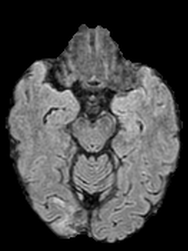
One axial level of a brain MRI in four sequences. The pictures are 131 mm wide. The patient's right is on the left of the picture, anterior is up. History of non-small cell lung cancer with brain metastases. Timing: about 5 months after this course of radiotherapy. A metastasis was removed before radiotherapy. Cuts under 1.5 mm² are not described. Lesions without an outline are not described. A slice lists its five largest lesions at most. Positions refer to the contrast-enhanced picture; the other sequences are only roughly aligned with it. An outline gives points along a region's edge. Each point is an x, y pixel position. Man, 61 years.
T2 FLAIR image.
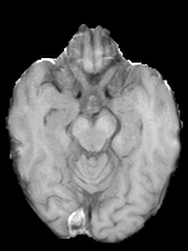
Unenhanced T1-weighted image.
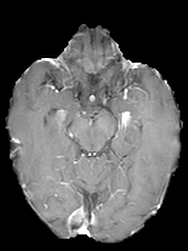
T1-weighted post-gadolinium image.
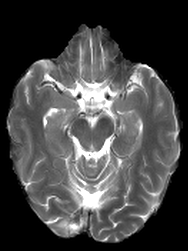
T2-weighted image.
Near the tentorium on the right there is enhancing tissue at the operated site, 8 × 5 mm. In the picture: outline 79,205 82,205 86,209 86,211 87,213 86,214 82,214 82,213 78,209 78,206.